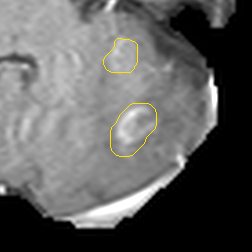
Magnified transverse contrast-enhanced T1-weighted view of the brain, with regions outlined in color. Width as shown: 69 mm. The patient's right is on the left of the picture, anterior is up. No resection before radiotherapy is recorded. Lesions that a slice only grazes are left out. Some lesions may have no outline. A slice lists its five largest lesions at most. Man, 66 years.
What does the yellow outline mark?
There is a faint lesion in the left posterior fossa, measuring 11 × 9 mm. An enhancing lesion in the left cerebellar hemisphere measures 17 × 10 mm.